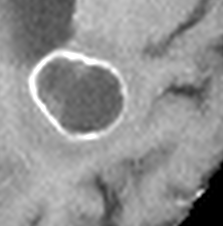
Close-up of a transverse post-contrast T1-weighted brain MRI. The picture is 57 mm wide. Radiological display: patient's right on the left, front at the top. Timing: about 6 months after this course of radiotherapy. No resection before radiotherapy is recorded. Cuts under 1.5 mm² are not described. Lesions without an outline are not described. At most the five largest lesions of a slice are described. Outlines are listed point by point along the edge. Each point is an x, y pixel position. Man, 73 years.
Findings: A metastatic lesion, 28 × 24 mm, lies in the left frontoparietal region. It enhances as a rim around a necrotic center. In the picture: outline 68,45 119,64 132,94 124,123 93,144 65,143 24,91 30,67.
Impression: Metastatic lesion in the left frontoparietal region.